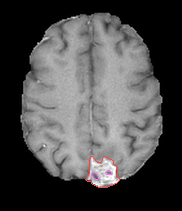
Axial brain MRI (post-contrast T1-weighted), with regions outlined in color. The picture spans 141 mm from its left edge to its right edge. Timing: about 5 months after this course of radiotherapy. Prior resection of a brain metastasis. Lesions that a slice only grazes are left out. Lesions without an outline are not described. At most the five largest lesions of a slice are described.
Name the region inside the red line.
In the left parieto-occipital region there is enhancing tissue at the site of surgery, 28 × 25 mm. Its center does not enhance.
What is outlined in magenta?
The non-enhancing core, 6 × 4 mm.